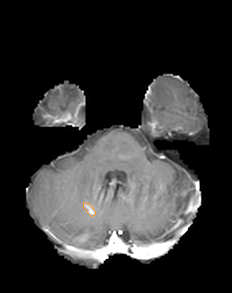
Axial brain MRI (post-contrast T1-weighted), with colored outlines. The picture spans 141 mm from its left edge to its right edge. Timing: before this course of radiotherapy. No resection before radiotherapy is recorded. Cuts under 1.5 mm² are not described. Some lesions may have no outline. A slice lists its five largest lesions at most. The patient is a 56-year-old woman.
Orange: tumor.
- An enhancing nodule in the right cerebellar hemisphere measures 10 × 4 mm.